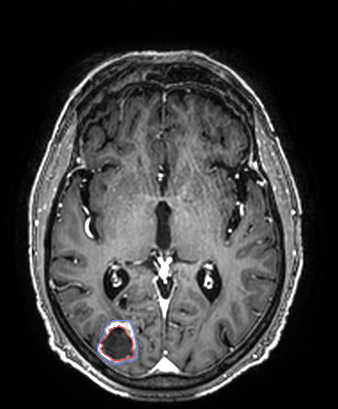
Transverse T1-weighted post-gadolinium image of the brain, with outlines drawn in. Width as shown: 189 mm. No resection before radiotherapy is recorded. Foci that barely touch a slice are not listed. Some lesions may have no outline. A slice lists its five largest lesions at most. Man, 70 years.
Blue: tumor; red: necrotic core.
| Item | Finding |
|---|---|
| Lesion 1 | ring-enhancing metastasis in the right parieto-occipital region, 26 × 23 mm, rim-enhancing |